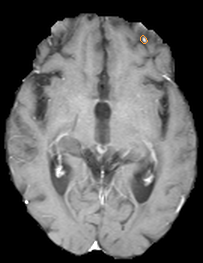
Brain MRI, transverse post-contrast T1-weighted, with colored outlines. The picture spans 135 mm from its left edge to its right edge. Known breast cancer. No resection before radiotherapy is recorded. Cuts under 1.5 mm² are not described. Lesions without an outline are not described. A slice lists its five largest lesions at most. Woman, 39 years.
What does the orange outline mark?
At the surface of the left frontal lobe there is an enhancing lesion, 5 × 4 mm.